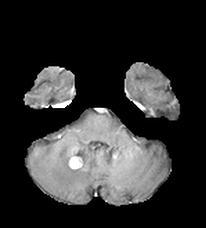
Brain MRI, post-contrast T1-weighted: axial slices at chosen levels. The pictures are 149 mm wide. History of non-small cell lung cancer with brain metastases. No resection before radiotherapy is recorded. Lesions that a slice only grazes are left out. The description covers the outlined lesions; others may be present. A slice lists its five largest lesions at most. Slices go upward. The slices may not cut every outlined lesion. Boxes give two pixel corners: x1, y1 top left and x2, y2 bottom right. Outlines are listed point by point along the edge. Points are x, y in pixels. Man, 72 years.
Slice 1: Metastatic lesion in the right cerebellar hemisphere, 13 × 11 mm.
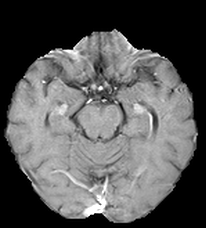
Slice 2: Poorly enhancing lesion in the left occipital lobe, 6 × 5 mm, outline 126,212 132,213 128,220 122,217.
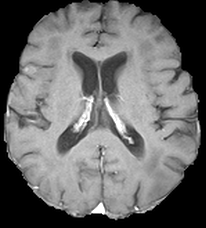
Slice 3: Lesion in the right frontal lobe, 10 × 7 mm, outline 25,66 32,66 36,68 37,72 34,75 27,75 23,71.
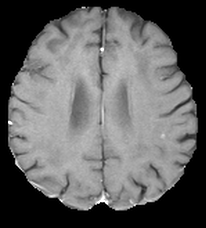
Slice 4: Faint lesion in the left frontoparietal region, 5 × 5 mm, outline 161,133 167,134 164,141 158,137.
Four metastases are outlined on this exam, with a total volume of 1.6 mL. The largest by volume, 13 × 11 mm, is in the right cerebellar hemisphere. Three lie above the tentorium and one below it.